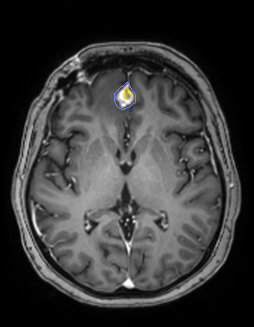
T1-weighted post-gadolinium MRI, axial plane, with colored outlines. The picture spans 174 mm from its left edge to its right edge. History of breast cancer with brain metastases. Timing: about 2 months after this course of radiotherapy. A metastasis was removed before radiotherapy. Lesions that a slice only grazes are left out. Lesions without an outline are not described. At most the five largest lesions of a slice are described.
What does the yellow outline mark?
The necrotic core, 7 × 4 mm.
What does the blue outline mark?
In the paramedian frontal region there is a metastasis, 18 × 15 mm. A necrotic, non-enhancing core lies within it.